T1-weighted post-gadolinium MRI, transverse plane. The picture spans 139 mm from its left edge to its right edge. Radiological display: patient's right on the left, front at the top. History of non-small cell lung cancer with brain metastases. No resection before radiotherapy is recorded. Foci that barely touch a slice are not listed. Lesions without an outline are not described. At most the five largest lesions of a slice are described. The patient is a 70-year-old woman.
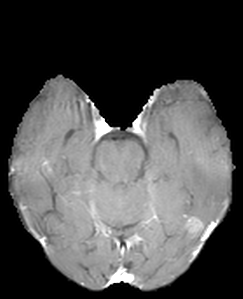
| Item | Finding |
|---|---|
| Lesion 1 | metastatic lesion near the tentorium on the left, 15 × 12 mm |